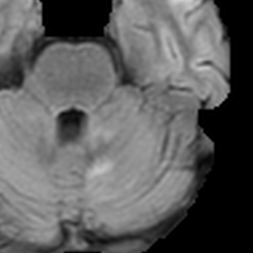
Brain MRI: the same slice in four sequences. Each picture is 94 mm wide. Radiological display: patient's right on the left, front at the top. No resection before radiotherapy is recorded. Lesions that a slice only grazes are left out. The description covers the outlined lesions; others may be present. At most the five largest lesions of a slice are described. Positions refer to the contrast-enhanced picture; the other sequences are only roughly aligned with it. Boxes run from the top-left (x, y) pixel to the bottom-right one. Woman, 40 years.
T2 FLAIR image.
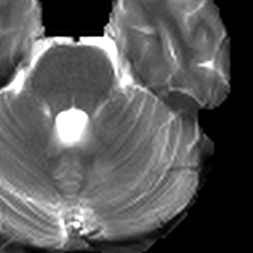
T2-weighted image.
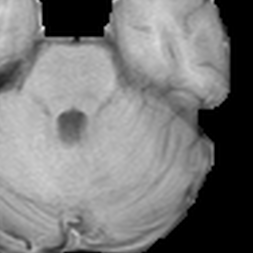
Unenhanced T1-weighted image.
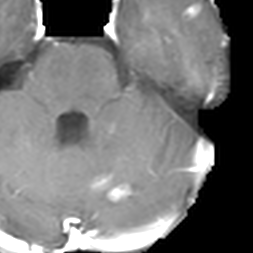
T1-weighted post-gadolinium image.
In the left cerebellar hemisphere there is an enhancing lesion, 8 × 5 mm. Bright T2/FLAIR signal (edema or treatment change) of 8 × 5 mm is outlined beside it. In the picture: box (92, 176) to (111, 190). A metastasis in the left cerebellar hemisphere measures 10 × 7 mm. In the picture: box (109, 184) to (134, 202). There is a faint lesion in the left cerebellar hemisphere, measuring 3 mm. Surrounding edema measures 7 × 5 mm on this slice. Location in the picture: box (109, 125) to (116, 133). An enhancing lesion, 9 × 6 mm, lies in the left temporal lobe. Location in the picture: box (182, 2) to (204, 21).